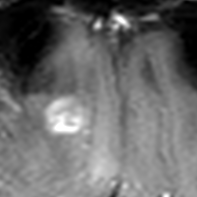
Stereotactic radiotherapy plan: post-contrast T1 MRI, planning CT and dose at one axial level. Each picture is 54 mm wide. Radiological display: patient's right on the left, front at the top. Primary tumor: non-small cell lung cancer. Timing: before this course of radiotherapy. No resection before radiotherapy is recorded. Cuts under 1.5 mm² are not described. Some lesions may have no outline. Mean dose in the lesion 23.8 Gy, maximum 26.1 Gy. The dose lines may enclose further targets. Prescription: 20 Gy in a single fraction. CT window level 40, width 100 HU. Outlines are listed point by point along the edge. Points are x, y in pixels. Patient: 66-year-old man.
There is a metastatic lesion in the right frontal lobe, measuring 15 × 11 mm. In the picture: outline 51,96 82,100 91,110 86,128 76,135 50,134 38,122 37,109.
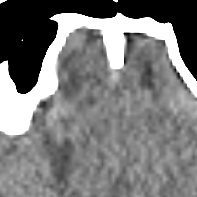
Planning CT at the same level.
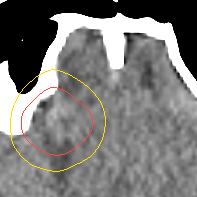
CT with isodose lines: the red line is the prescription dose and the yellow line half of it.
- On this slice all or nearly all of the lesion lies inside the prescription line.
- The prescription dose covers 91% of the lesion's volume.
- The half-dose line encloses 28 × 26 mm on this slice.